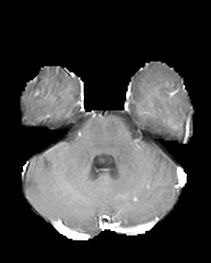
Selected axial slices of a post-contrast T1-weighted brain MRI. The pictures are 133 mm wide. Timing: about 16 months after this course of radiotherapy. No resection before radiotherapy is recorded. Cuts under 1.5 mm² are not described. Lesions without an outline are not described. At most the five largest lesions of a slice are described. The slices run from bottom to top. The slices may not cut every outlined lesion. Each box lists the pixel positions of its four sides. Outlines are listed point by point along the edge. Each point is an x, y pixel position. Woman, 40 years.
Slice 1: Lesion in the left cerebellar hemisphere, 15 × 6 mm, outline (117, 193) (130, 194) (133, 196) (137, 196) (139, 200) (134, 204) (128, 204) (125, 201) (116, 199) (115, 195).
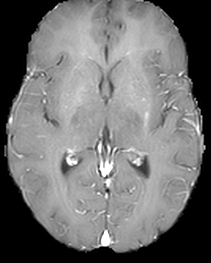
Slice 2: Enhancing nodule in the left deep gray matter, 7 × 5 mm, outline (147, 110) (150, 111) (150, 120) (145, 121) (144, 113).
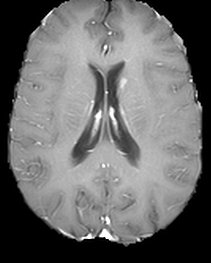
Slice 3: Enhancing lesion in the left cerebral hemisphere, 8 × 5 mm, outline (124, 77) (128, 78) (128, 82) (123, 88) (120, 88) (120, 79).
- Three metastases are outlined on this exam, with a total volume of 0.70 mL.
- The largest by volume, 15 × 6 mm, is in the left cerebellar hemisphere.
- Two lie above the tentorium and one below it.